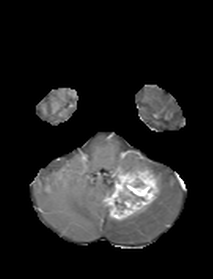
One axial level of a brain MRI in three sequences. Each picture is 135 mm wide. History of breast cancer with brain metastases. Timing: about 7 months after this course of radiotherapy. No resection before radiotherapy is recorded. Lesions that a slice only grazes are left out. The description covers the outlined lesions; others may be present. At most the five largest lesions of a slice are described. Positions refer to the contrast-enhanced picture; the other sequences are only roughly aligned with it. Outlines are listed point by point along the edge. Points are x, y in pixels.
Contrast-enhanced T1-weighted image.
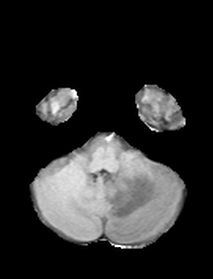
Pre-contrast T1-weighted image.
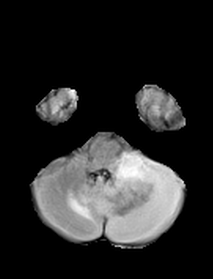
FLAIR image.
A metastasis in the left cerebellar hemisphere measures 40 × 32 mm. It is partly non-enhancing, probably from necrosis. Bright T2/FLAIR signal (edema or treatment change) of 75 × 58 mm surrounds it. Location in the picture: outline 118,167 127,171 149,168 161,184 157,200 146,211 124,220 111,219 102,202 114,186 112,174.